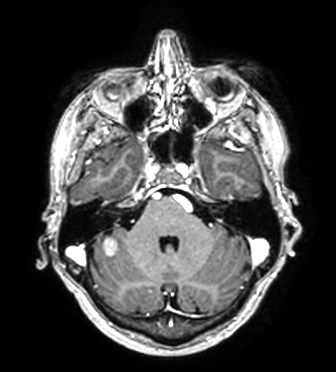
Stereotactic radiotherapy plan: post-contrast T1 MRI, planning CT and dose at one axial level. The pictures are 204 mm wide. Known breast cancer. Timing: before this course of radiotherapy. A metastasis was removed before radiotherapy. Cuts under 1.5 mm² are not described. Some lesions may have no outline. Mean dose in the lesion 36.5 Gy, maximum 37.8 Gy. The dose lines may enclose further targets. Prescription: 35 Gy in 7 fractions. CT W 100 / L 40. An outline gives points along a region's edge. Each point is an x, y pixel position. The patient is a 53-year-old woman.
In the right cerebellar hemisphere there is enhancing tissue at the operated site, 12 × 11 mm. Position: outline 108,237 119,242 119,253 114,257 107,257 102,252 102,241.
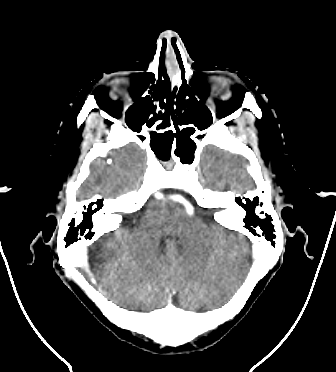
Planning CT at the same level.
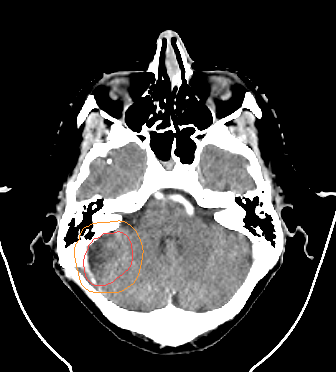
CT with isodose lines: the red line is the prescription dose and the orange line half of it.
Findings: On this slice all or nearly all of the lesion lies inside the prescription line. The prescription dose covers 100% of the lesion's volume.